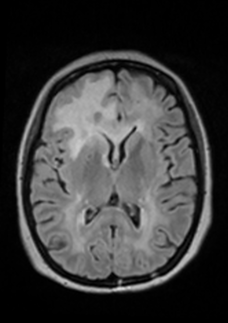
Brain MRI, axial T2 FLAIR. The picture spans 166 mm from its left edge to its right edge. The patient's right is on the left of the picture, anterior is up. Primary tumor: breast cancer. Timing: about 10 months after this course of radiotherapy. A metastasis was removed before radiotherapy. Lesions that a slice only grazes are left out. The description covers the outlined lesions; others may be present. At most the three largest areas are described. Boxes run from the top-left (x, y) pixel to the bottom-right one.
Bright signal of 66 × 57 mm, edema or treatment change, lies around a 14 × 11 mm lesion in the right cerebral hemisphere. Extent of the bright signal: box (53, 75) to (132, 160). Edema of 9 × 4 mm is seen at this level, with no outlined lesion in it. Extent of the bright signal: box (103, 153) to (107, 165).